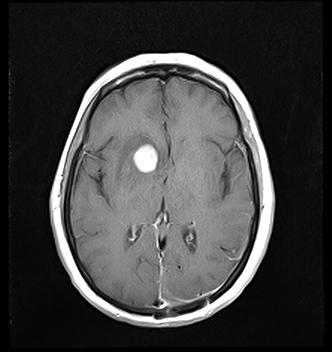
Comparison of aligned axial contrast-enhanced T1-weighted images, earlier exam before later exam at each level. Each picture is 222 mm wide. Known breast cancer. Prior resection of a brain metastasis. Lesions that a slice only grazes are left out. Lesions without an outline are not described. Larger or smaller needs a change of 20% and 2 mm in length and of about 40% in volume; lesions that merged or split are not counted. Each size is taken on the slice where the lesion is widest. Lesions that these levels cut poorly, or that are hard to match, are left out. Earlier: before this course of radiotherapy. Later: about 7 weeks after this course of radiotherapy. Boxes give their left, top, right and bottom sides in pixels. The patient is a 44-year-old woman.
Level 1, earlier: lesion in the right cerebral hemisphere, 22 mm, box left=131, top=143, right=160, bottom=173.
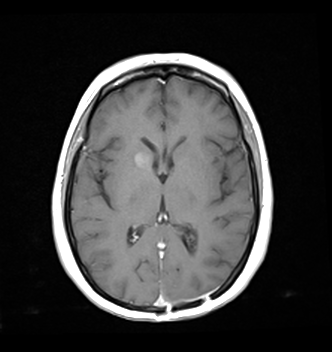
Level 1, later: the lesion in the right cerebral hemisphere has shrunk from 22 to 14 mm, box left=133, top=152, right=151, bottom=170.
Outlined metastases on the whole exam: one earlier, one now. Their volume is 1.4 mL, previously 5.2 mL. Among the lesions described: one smaller.